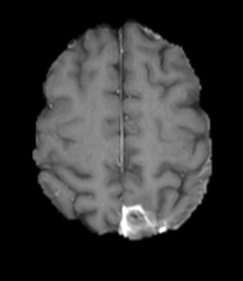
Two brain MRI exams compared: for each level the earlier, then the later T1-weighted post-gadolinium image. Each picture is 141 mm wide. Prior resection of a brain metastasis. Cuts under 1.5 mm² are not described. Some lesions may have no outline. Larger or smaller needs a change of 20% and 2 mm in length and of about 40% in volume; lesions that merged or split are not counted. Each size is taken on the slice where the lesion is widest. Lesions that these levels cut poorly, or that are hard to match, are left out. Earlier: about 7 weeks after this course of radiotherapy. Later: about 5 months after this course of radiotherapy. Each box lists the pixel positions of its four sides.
Level 1, earlier: enhancing tissue at the operated site in the left parieto-occipital region, 29 mm, box left=120, top=204, right=162, bottom=239.
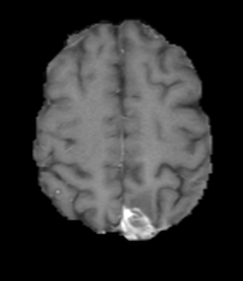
Level 1, later: the enhancing tissue at the site of surgery in the left parieto-occipital region measures 32 mm, previously 29 mm (volume 7.8 to 7.0 mL), box left=116, top=205, right=169, bottom=241.
{"outlined metastases apart from tissue at the site of surgery": "0 earlier, 0 later", "their volume": "0 to 0 mL"}